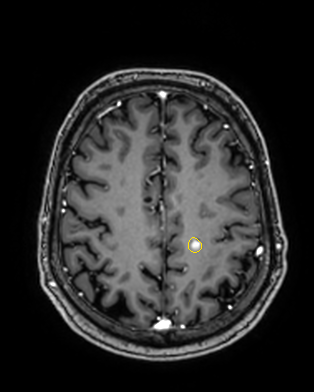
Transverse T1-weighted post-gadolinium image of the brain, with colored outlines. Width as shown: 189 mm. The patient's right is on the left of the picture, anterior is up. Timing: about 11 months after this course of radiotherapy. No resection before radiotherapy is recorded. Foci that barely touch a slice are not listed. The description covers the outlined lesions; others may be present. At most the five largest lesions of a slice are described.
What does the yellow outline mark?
An enhancing metastasis in the left frontoparietal region measures 9 × 8 mm.